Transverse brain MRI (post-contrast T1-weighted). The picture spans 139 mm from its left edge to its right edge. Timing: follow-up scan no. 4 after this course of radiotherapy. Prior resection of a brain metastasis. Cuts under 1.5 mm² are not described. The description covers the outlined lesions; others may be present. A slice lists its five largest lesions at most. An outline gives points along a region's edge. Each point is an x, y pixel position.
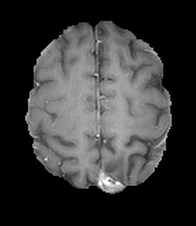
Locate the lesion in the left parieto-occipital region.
Outline 100,170 106,174 115,177 124,185 124,188 116,193 106,193 102,191 97,186.
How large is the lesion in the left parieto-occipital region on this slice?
About 21 × 13 mm.